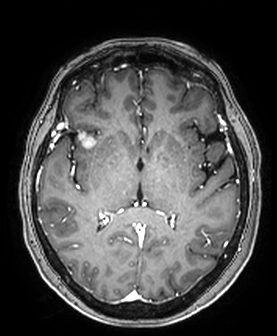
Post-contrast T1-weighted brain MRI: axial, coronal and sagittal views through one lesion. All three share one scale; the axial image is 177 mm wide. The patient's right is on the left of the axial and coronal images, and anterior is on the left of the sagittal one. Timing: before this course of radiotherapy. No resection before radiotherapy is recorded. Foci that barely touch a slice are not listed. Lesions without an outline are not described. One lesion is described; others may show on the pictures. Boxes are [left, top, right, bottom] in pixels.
Axial: 16 × 11 mm, box [78, 129, 97, 151].
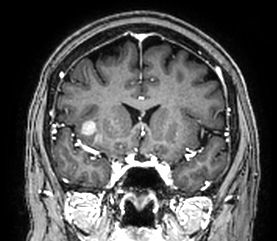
Coronal: 14 × 11 mm, box [78, 120, 98, 137].
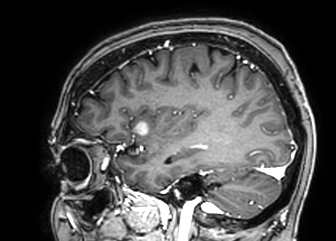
Sagittal: 12 × 11 mm, box [132, 120, 150, 137].
There is a metastatic lesion in the right fronto-insular region. It measures 16 × 11 mm in the axial plane and 11 mm in total height, with a volume of 0.78 mL.